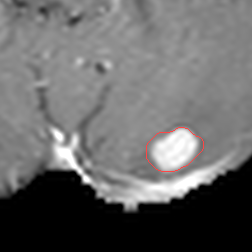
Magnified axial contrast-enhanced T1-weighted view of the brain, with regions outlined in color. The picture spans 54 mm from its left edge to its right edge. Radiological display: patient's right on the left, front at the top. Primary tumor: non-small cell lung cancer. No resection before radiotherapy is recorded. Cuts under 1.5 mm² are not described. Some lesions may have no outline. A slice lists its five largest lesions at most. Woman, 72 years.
Red: tumor.
- In the left cerebellar hemisphere there is an enhancing lesion, 13 × 9 mm.